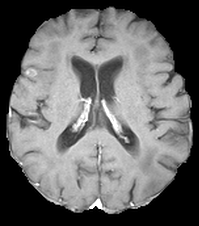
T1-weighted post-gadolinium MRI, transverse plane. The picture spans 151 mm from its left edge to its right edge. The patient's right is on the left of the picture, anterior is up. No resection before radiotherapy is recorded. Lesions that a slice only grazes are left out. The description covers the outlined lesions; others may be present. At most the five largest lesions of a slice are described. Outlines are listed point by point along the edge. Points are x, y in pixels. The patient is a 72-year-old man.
There is a faint lesion in the right frontal lobe, measuring 10 × 8 mm. Location in the picture: outline 28,68 35,68 38,71 38,75 35,77 26,76 25,71.